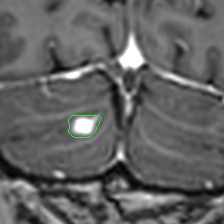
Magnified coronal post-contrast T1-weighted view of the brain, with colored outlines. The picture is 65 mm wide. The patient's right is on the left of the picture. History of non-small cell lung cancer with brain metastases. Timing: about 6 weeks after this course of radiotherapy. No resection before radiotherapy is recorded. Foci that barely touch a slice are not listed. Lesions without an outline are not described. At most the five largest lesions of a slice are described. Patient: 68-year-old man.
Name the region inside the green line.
In the right cerebellar hemisphere there is an enhancing lesion, 10 × 8 mm.